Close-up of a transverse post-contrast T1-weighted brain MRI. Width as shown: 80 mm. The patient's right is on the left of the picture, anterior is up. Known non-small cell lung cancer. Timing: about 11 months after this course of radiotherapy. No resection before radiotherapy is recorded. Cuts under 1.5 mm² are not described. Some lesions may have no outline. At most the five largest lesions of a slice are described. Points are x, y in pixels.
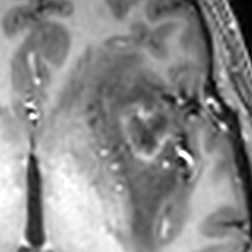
A metastasis, 22 × 20 mm, lies in the left cerebral hemisphere. It has a non-enhancing center. Location in the picture: (149, 127).